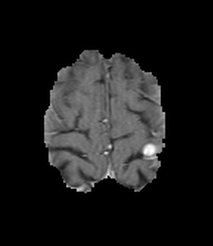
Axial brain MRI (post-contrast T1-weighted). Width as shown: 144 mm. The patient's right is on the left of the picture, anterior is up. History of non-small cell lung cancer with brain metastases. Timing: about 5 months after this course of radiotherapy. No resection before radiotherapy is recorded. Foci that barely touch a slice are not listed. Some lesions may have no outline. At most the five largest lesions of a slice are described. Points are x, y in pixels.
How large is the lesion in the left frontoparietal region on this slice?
About 11 × 11 mm.
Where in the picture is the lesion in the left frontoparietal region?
(149, 150).
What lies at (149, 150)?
An enhancing metastasis in the left frontoparietal region measures 11 × 11 mm.